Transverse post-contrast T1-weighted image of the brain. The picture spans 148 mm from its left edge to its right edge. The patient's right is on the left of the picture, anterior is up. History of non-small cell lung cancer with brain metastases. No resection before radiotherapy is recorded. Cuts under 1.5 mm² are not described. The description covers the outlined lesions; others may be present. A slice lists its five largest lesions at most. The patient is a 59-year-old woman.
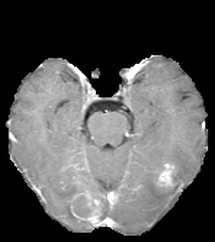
Findings: Two lesions are outlined on this slice. Near the tentorium on the right there is an enhancing metastasis, 23 × 20 mm. It enhances as a rim around a necrotic center. There is a metastasis in the left cerebral hemisphere, measuring 21 × 16 mm.
Impression: Multiple brain metastases.